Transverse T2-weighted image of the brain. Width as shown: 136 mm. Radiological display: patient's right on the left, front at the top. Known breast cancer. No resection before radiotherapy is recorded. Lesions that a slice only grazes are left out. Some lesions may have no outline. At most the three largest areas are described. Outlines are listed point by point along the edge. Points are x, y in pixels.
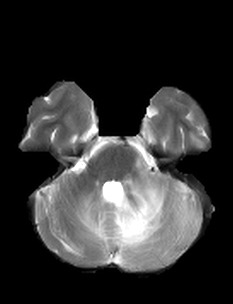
Findings: Edema of 71 × 68 mm surrounds a 26 × 19 mm lesion in the left cerebellar hemisphere. Extent of the bright signal: outline 139,152 195,199 203,217 200,230 180,255 145,270 125,268 117,250 83,219 83,207 93,188 104,186 103,195 112,200 119,196, with a gap at outline 134,190 146,199 138,223 129,230 116,230 105,213 122,205.
Impression: Perilesional edema.